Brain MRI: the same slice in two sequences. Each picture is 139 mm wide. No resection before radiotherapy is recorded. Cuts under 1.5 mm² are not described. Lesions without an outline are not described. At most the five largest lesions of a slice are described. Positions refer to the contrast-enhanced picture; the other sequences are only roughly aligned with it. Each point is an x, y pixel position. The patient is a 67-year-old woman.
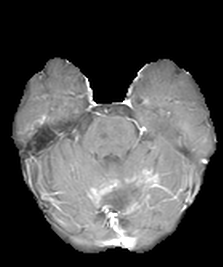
T1-weighted post-gadolinium image.
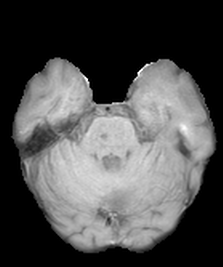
Pre-contrast T1-weighted image.
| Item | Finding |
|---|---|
| Lesion 1 | faint lesion in the cerebellum on both sides of the midline, 46 × 24 mm; (122, 194) |